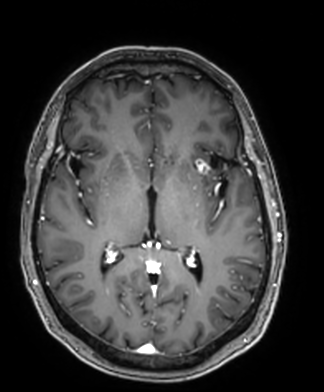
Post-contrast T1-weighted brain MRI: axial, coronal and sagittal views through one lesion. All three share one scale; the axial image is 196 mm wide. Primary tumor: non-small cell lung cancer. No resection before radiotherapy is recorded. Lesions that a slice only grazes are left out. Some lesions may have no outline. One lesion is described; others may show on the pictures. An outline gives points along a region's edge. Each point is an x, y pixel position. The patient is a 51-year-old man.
Axial: 12 × 8 mm, outline (197, 158) (202, 158) (210, 165) (211, 170) (207, 175) (203, 175) (198, 171) (198, 168) (195, 165) (195, 160).
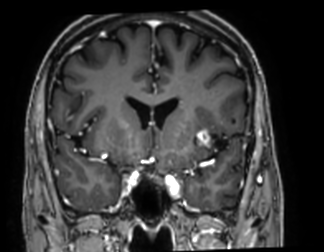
Coronal: 13 × 9 mm, outline (203, 127) (210, 130) (211, 134) (210, 148) (203, 145) (199, 145) (199, 143) (197, 142) (198, 139) (196, 133).
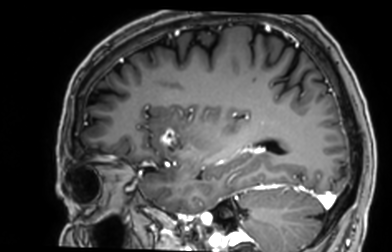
Sagittal: 12 × 9 mm, outline (167, 127) (173, 127) (175, 129) (175, 141) (171, 145) (163, 145) (160, 142) (160, 137).
The images show an enhancing metastasis in the left subinsular region. Overall size: 12 × 8 mm axially, 13 mm craniocaudally; volume 0.50 mL. The non-enhancing core makes up 5% of its volume.